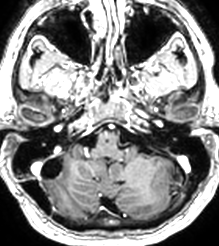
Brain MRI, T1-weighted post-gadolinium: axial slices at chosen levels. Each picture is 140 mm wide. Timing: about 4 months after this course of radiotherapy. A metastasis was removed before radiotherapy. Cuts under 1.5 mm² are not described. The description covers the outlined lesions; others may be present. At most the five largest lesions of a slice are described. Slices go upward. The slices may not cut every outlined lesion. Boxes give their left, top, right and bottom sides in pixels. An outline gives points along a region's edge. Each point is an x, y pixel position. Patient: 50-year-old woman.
Slice 1: Outlined tissue at the site of surgery at the surface of the right cerebellar hemisphere, 6 × 3 mm, box left=56, top=172, right=62, bottom=180.
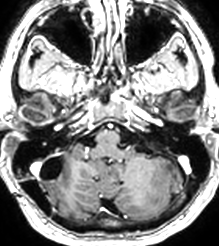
Slice 2: Enhancing tissue at the operated site at the surface of the right cerebellar hemisphere, 2 mm, box left=51, top=180, right=54, bottom=183; enhancing tissue at the operated site at the surface of the right cerebellar hemisphere, 5 mm, box left=57, top=174, right=62, bottom=181.
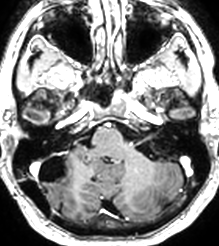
Slice 3: Outlined tissue at the site of surgery over the right cerebellar hemisphere, 13 mm long and up to 3 mm thick, outline (66, 163) (70, 164) (70, 167) (72, 169) (72, 174) (70, 176) (70, 178) (66, 182) (62, 183) (61, 181) (68, 174) (68, 166).
Findings: Outlined tissue at the operated site over the right cerebellar hemisphere measures 14 × 6 mm.